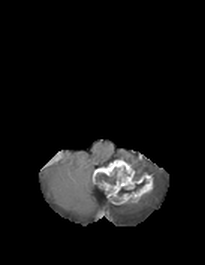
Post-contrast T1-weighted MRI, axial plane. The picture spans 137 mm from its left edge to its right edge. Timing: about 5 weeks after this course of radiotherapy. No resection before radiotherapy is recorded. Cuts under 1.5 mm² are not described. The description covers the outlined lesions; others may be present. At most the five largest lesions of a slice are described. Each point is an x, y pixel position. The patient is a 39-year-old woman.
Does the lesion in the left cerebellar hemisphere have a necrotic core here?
Yes, a necrotic core is outlined in it.
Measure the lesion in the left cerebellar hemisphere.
About 42 × 31 mm.
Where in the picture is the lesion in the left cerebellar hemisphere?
(116, 181).